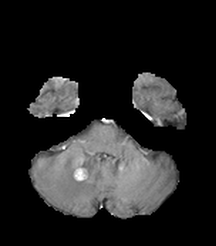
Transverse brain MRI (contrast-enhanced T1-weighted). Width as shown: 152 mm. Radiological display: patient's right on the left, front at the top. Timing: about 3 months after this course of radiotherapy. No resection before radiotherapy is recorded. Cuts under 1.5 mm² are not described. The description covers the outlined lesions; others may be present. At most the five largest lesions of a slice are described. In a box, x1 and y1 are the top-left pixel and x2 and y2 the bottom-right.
- There is an enhancing metastasis in the right cerebellar hemisphere, measuring 13 × 11 mm. Position: box x1=71 y1=167 x2=88 y2=182.